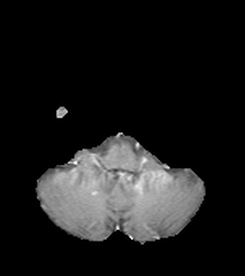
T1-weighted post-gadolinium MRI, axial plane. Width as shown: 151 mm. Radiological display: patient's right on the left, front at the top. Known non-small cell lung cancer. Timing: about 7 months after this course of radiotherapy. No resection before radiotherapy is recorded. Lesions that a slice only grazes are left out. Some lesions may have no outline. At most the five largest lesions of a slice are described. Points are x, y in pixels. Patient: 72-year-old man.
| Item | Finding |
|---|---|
| Lesion 1 | faint lesion in the right cerebellar hemisphere, 4 mm; (94, 193) |